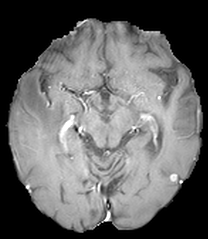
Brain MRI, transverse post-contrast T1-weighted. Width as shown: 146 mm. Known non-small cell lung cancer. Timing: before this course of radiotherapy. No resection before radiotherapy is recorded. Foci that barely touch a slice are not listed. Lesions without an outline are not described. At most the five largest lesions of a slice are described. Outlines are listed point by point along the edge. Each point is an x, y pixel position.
{"lesion 1": "metastasis in the left temporo-occipital region, 7 × 6 mm; outline 172,173 177,173 178,175 177,182 170,181 170,175"}